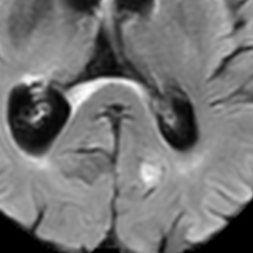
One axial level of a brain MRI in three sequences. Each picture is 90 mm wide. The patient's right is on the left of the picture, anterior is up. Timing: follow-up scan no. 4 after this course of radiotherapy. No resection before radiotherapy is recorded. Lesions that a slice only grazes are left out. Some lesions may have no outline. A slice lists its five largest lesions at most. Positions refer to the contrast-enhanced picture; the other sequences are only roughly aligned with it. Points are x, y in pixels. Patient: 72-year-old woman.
T2 FLAIR image.
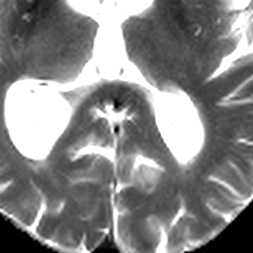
T2-weighted image.
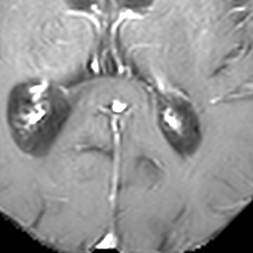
Contrast-enhanced T1-weighted image.
- A poorly enhancing lesion in the left parieto-occipital region measures 15 × 9 mm. There is no edema around it at this level. Location in the picture: (152, 173).